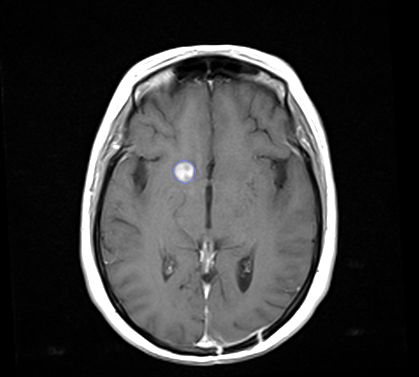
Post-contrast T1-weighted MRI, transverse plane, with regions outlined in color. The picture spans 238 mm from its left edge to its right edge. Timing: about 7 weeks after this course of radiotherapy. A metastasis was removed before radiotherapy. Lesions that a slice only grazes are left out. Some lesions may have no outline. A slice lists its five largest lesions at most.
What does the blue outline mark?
An enhancing lesion, 13 × 12 mm, lies in the right cerebral hemisphere.